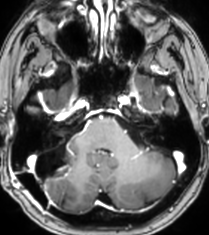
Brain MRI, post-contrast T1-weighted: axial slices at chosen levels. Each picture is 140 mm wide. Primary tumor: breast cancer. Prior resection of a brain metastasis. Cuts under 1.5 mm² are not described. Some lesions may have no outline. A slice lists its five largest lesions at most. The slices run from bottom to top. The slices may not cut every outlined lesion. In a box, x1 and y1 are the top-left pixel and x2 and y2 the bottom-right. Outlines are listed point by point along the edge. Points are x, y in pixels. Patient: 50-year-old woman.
Slice 1: Enhancing tissue at the site of surgery over the right cerebellar hemisphere, 24 mm from end to end in two parts, parts at (58, 178) and (68, 149); enhancing tissue at the operated site at the surface of the right cerebellar hemisphere, 8 × 4 mm, (63, 167).
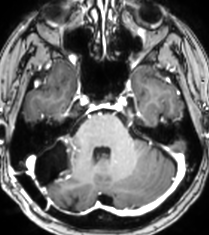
Slice 2: Enhancing tissue at the site of surgery over the right cerebellar hemisphere, 31 mm from end to end in three parts, parts at (62, 179) and (62, 138) and (73, 145).
- Outlined tissue at the operated site over the right cerebellar hemisphere measures 31 × 12 mm.